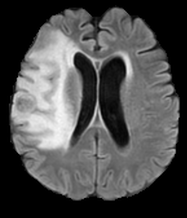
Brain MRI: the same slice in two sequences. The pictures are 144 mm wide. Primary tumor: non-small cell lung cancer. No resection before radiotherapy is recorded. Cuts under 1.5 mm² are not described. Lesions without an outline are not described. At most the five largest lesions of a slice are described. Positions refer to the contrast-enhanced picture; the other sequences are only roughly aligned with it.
T2 FLAIR image.
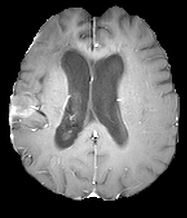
Post-contrast T1-weighted image.
Findings: A metastasis, 23 × 20 mm, lies in the right frontoparietal region. A necrotic, non-enhancing core lies within it. Bright T2/FLAIR signal (edema or treatment change) of 93 × 51 mm surrounds it.
Impression: Enhancing metastasis in the right frontoparietal region.